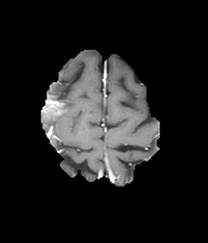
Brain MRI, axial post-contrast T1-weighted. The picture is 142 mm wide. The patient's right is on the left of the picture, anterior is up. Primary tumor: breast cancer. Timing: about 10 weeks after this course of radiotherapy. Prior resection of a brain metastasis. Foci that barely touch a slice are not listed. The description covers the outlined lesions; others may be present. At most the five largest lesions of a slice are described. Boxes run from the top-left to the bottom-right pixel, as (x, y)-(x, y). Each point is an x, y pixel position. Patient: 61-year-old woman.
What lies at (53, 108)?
Enhancing tissue at the site of surgery, 18 × 17 mm, lies over the right frontoparietal region.
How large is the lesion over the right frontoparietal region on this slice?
About 18 × 17 mm.